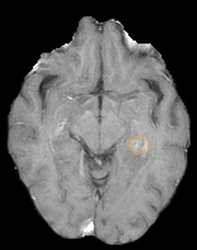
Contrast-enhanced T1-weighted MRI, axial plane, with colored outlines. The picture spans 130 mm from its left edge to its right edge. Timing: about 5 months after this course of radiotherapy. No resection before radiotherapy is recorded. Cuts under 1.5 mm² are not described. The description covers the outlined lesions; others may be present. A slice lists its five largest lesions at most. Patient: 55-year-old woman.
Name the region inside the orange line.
In the left cerebral hemisphere there is a poorly enhancing lesion, 13 × 13 mm.